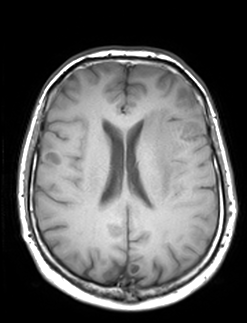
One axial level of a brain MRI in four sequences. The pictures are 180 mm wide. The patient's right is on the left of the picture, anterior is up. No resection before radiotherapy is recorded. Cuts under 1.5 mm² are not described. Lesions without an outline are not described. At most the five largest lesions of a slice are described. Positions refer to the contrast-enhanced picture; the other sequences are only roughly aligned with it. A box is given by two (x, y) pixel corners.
Pre-contrast T1-weighted image.
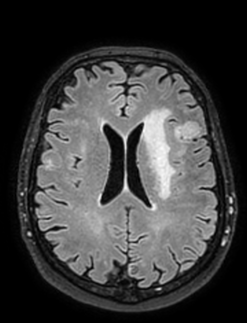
FLAIR image.
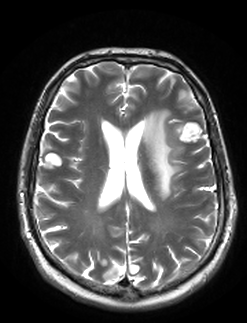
T2-weighted image.
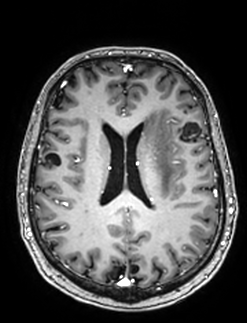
Post-contrast T1-weighted image.
In the left frontal lobe there is a largely non-enhancing lesion, 14 × 12 mm. Bright T2/FLAIR signal (edema or treatment change) of 67 × 38 mm surrounds it. Location in the picture: box (181, 123)-(198, 140).